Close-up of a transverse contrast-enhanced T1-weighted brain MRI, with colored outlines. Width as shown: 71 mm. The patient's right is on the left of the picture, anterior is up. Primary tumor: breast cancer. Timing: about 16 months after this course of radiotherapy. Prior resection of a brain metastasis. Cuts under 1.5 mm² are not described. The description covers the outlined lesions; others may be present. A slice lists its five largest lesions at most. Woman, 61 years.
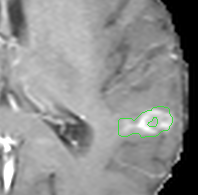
Green: tumor.
Enhancing tissue at the operated site in the left temporoparietal region measures 20 × 11 mm.